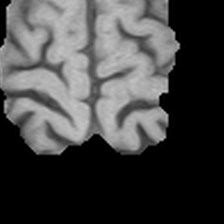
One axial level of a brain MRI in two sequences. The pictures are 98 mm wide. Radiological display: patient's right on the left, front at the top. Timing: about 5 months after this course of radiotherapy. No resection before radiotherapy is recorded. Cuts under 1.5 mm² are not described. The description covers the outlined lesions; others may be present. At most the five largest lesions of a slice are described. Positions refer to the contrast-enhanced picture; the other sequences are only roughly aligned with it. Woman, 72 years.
Unenhanced T1-weighted image.
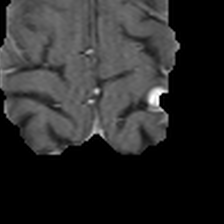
Post-contrast T1-weighted image.
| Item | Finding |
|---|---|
| Lesion 1 | metastatic lesion in the left frontoparietal region, 12 × 9 mm |